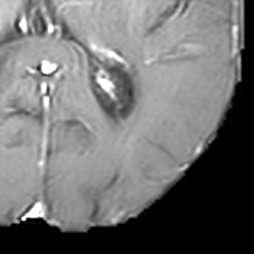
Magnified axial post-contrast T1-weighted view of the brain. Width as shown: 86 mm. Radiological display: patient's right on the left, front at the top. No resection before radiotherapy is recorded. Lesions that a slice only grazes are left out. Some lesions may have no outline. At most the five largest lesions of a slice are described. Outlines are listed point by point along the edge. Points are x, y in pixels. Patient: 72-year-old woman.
- There is a poorly enhancing lesion in the left parieto-occipital region, measuring 14 × 8 mm. Position: outline 68,117 78,120 99,141 93,152 84,153 70,143 64,131 64,121.